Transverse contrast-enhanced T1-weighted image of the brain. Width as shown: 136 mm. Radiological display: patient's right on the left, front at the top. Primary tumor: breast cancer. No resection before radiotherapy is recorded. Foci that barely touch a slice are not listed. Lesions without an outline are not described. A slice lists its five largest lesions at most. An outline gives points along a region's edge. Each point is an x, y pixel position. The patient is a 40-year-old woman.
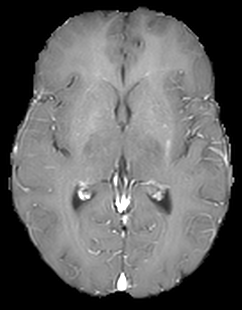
- A poorly enhancing lesion in the left deep gray matter measures 7 × 4 mm. In the picture: outline (168, 138) (172, 139) (172, 149) (169, 151) (165, 149) (165, 142).